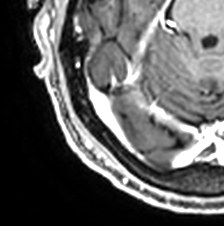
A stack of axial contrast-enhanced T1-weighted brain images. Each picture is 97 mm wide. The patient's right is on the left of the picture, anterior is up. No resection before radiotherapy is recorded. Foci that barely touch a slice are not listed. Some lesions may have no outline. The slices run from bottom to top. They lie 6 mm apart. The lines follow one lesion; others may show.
Slice 1: the lesion has no outline here.
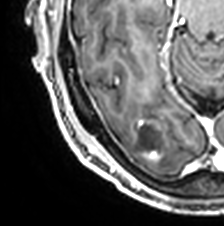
Slice 2: 20 × 11 mm, with a necrotic core.
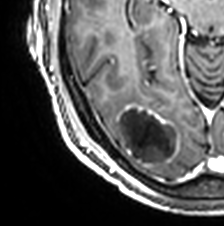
Slice 3: 30 × 23 mm, with a necrotic core.
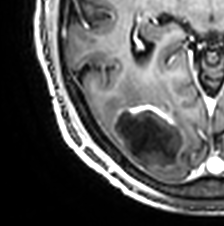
Slice 4: 32 × 26 mm, with a necrotic core.
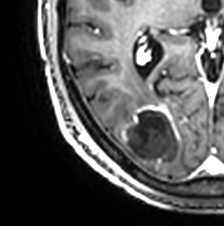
Slice 5: 28 × 25 mm, with a necrotic core.
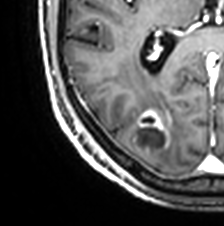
Slice 6: 20 × 19 mm, with a necrotic core.
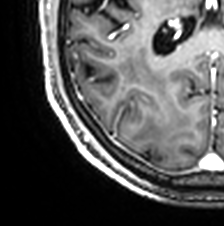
Slice 7: the lesion has no outline here.
The images show a ring-enhancing lesion in the right parieto-occipital region. It measures 32 × 26 mm in the axial plane and 30 mm in total height, with a volume of 11 mL. About 80% of the lesion is necrotic.